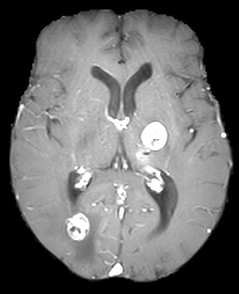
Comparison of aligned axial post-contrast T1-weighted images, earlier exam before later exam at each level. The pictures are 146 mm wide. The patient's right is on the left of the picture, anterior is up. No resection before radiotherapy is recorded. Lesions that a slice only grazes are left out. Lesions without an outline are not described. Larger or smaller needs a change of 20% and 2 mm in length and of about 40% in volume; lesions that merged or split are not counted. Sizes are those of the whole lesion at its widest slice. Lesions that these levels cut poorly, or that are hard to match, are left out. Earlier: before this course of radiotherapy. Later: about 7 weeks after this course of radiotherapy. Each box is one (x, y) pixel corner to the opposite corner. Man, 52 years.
Level 1, earlier: lesion in the right parieto-occipital region, 18 mm, box (66, 213) to (90, 242); lesion in the left deep gray matter, 20 mm, box (140, 122) to (168, 150).
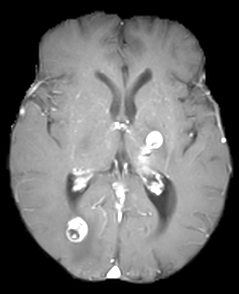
Level 1, later: the lesion in the right parieto-occipital region measures 17 mm against 18 mm before (volume 2.9 to 2.2 mL), box (65, 217) to (88, 245); the lesion in the left deep gray matter has shrunk from 20 to 13 mm, box (146, 130) to (163, 148).
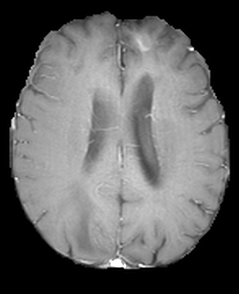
Level 2, earlier: lesion in the left frontal lobe, 13 mm, box (135, 37) to (150, 52).
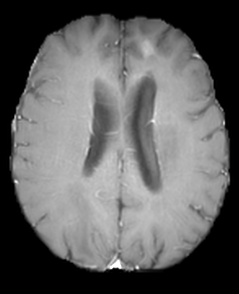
Level 2, later: the lesion in the left frontal lobe measures 10 mm, previously 13 mm (volume 0.54 to 0.49 mL), box (142, 40) to (153, 57).
Among the lesions described: one smaller.